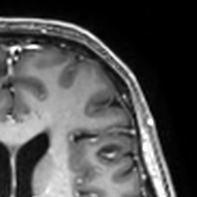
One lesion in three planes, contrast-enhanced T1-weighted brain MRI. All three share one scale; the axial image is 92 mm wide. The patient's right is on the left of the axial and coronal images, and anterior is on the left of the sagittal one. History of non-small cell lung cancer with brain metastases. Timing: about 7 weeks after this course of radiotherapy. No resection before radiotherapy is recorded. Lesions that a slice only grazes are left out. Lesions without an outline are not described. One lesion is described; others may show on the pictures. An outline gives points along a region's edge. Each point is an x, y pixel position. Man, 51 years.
Axial: 7 × 4 mm, outline 110,151 116,151 117,152 117,155 114,158 107,158 103,154 107,153.
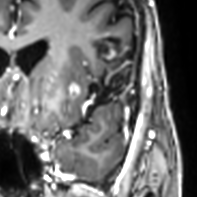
Coronal: 8 × 6 mm, outline 110,44 115,47 117,57 111,60 104,59 103,56 108,53 108,46.
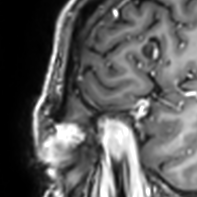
Sagittal: 7 × 4 mm, outline 154,45 160,49 160,54 157,59 151,58.
{"lesion": "enhancing lesion in the left frontal lobe", "size": "7 × 4 mm axial, 7 mm high, 0.07 mL"}